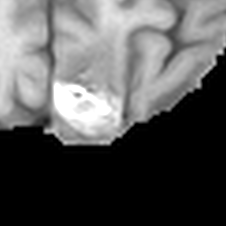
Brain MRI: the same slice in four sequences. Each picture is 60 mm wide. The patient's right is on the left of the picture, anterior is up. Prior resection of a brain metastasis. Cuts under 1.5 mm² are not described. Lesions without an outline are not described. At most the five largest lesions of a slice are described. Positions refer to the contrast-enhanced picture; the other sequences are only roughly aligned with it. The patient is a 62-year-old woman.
Unenhanced T1-weighted image.
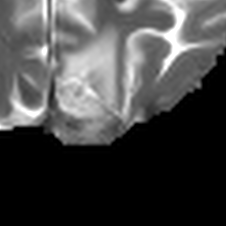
T2-weighted image.
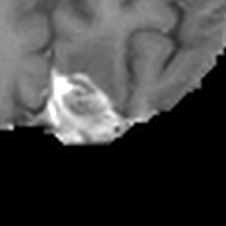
Post-contrast T1-weighted image.
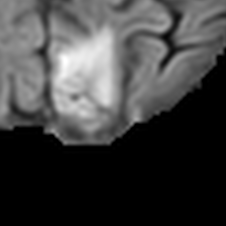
T2 FLAIR image.
{"lesion 1": "enhancing tissue at the operated site in the left parieto-occipital region, 31 × 21 mm, non-enhancing center, edema 22 × 17 mm beside it"}